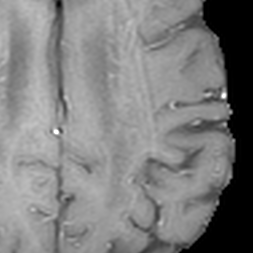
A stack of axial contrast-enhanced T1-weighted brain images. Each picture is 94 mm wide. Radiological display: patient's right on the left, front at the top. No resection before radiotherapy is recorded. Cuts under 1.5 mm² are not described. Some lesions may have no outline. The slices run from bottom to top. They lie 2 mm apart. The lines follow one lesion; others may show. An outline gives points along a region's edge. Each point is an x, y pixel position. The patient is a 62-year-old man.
Slice 1: the lesion has no outline here.
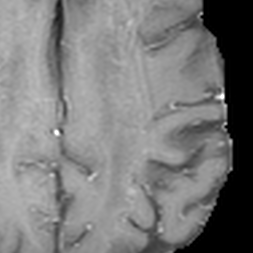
Slice 2: 10 × 5 mm, faint, outline 132,176 136,177 134,189 136,202 129,203 125,199 125,186.
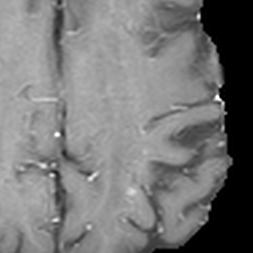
Slice 3: 9 × 5 mm, faint, outline 131,179 136,180 136,199 126,203 125,188.
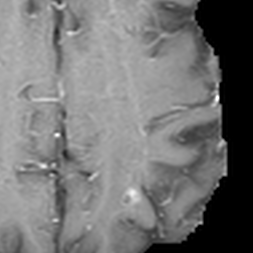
Slice 4: 8 × 6 mm, with a necrotic core, outline 130,191 134,191 139,199 132,206 126,208 121,206 120,201 123,195.
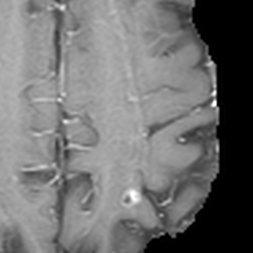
Slice 5: 8 × 7 mm, with a necrotic core, outline 127,189 136,190 139,199 135,206 126,208 123,206 121,197 123,190.
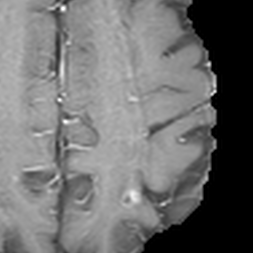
Slice 6: 8 × 7 mm, with a necrotic core, outline 128,190 139,194 138,203 131,209 120,205 120,196.
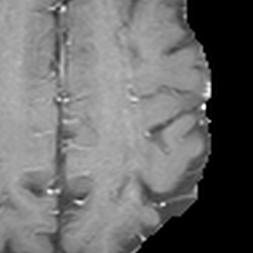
Slice 7: the lesion has no outline here.
There is a metastatic lesion in the left parietal lobe. It measures 10 × 5 mm in the axial plane and 10 mm in total height, with a volume of 0.34 mL. About 12% of the lesion is necrotic.